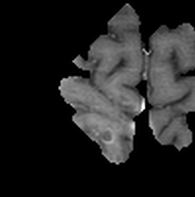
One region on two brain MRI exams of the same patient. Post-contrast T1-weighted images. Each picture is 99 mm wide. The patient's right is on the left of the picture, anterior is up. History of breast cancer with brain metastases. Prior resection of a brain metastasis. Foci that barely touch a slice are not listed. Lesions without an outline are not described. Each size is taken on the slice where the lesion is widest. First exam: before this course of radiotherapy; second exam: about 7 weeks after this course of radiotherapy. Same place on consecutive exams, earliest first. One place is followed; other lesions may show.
First exam: 10 × 6 mm, 0.17 mL, faint.
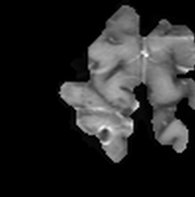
Second exam: 12 × 11 mm, 0.38 mL, faint.
- The images follow a metastasis in the right frontoparietal region.
- On the second exam, it measures 12 mm, previously 10 mm (volume 0.17 to 0.38 mL).